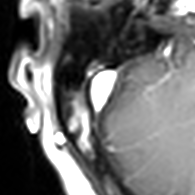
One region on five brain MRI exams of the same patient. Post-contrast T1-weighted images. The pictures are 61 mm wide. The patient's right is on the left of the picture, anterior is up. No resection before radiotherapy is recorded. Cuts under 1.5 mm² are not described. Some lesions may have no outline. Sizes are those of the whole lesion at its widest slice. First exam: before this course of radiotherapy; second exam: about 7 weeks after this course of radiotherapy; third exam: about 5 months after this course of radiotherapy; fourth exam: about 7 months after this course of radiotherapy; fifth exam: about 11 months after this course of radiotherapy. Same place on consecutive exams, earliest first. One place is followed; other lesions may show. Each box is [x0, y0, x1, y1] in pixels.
First exam: no lesion outlined at this place.
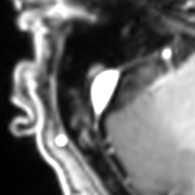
Second exam: no lesion outlined at this place.
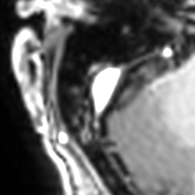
Third exam: no lesion outlined at this place.
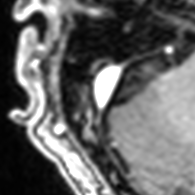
Fourth exam: no lesion outlined at this place.
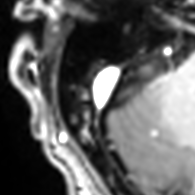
Fifth exam: 4 mm, 0.02 mL, box [149, 128, 161, 139].
- The images follow a lesion in the right cerebellar hemisphere.
- On the second exam, it has no outline yet.
- On the third exam, it has no outline yet.
- On the fourth exam, it has no outline yet.
- On the fifth exam, it has newly appeared (4 mm).